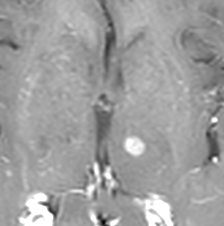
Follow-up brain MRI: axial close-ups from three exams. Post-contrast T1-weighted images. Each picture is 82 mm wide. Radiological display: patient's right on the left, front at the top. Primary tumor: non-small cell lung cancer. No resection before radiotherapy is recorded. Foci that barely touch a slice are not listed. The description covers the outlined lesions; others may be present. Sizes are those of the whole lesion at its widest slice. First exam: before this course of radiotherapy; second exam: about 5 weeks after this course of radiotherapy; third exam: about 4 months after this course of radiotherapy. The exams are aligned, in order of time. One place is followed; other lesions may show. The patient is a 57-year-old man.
First exam: 10 × 8 mm, 0.43 mL.
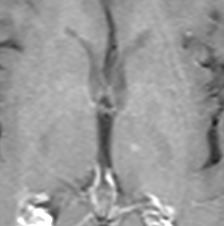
Second exam: 5 mm, 0.07 mL, faint.
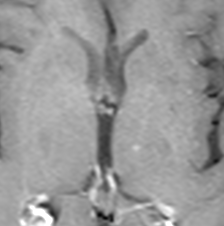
Third exam: 3 mm, 0.03 mL, faint.
- Target: a metastasis in the left deep gray matter.
- On the second exam, it decreased from 10 to 5 mm (volume 0.43 to 0.07 mL).
- On the third exam, it measures 3 mm against 5 mm before (volume 0.07 to 0.03 mL).